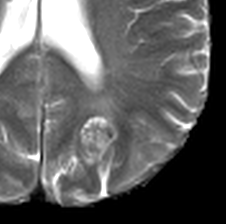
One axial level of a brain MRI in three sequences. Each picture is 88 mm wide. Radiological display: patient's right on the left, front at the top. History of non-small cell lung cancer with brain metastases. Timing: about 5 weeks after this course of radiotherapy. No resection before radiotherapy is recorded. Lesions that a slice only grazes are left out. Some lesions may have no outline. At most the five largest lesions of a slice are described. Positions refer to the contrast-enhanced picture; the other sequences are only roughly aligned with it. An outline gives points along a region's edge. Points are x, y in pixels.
T2-weighted image.
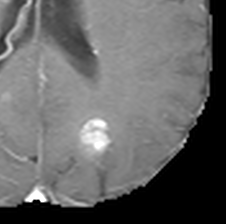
T1-weighted post-gadolinium image.
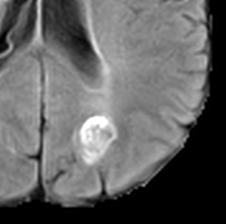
FLAIR image.
Findings: A lesion, 5 × 5 mm in the part shown, lies in the right parietal lobe. It barely stands out from the surrounding brain here. No surrounding edema is seen on this slice. In the picture: outline 5,91 12,95 11,102 0,102 0,95. An enhancing metastasis, 18 × 14 mm, lies in the left parietal lobe. T2/FLAIR-bright signal of 9 × 4 mm, in keeping with edema, is outlined beside it. Location in the picture: outline 90,116 106,116 113,138 113,145 93,160 78,148 78,128.
Impression: Multiple brain metastases.